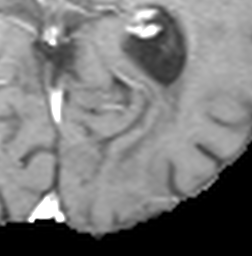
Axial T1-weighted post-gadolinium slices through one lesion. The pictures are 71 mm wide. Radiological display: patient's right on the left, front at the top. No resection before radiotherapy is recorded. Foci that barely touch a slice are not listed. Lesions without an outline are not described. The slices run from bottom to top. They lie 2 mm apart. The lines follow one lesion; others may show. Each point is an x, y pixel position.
Slice 1: the lesion has no outline here.
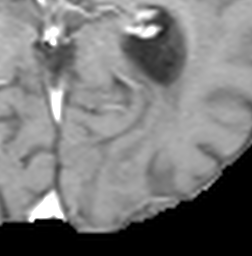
Slice 2: 6 × 5 mm, faint, (125, 170).
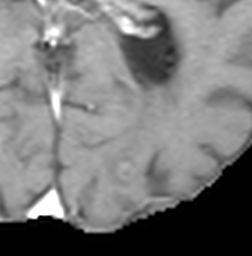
Slice 3: 6 × 6 mm, faint, (125, 170).
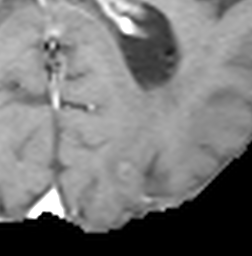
Slice 4: 6 × 5 mm, faint, (124, 170).
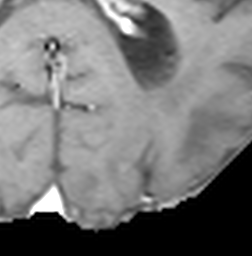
Slice 5: 4 mm, faint, (123, 168).
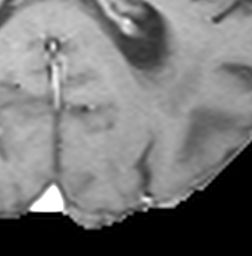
Slice 6: 2 mm, faint, (122, 168).
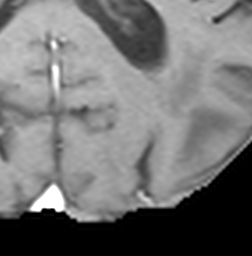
Slice 7: the lesion has no outline here.
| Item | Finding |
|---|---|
| Lesion | metastatic lesion in the left parieto-occipital region |
| Size | 6 × 6 mm axial, 11 mm high, 0.18 mL |